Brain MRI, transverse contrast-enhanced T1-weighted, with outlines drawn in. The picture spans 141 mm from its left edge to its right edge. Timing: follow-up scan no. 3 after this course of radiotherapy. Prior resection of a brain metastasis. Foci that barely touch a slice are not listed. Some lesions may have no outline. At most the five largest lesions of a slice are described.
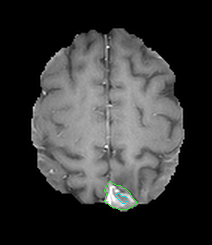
Green: tumor; cyan: non-enhancing core.
There is enhancing tissue at the site of surgery in the left parietal lobe, measuring 23 × 15 mm. Its center does not enhance.